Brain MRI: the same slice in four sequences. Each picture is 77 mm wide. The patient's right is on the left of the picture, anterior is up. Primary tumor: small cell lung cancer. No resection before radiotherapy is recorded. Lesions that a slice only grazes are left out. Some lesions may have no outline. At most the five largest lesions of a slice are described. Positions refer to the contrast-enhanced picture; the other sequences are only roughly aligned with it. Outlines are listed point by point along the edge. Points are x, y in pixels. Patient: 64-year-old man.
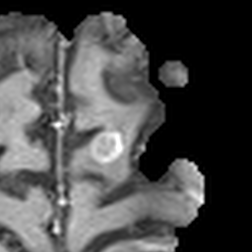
Post-contrast T1-weighted image.
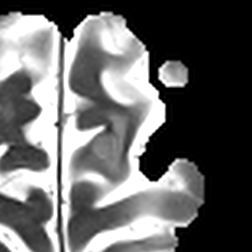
T2-weighted image.
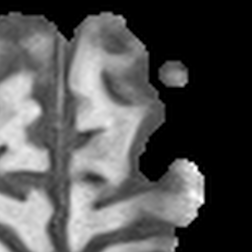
Unenhanced T1-weighted image.
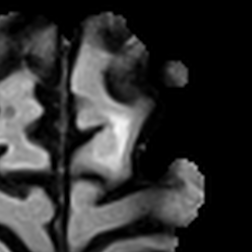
T2 FLAIR image.
An enhancing lesion, 12 × 11 mm, lies in the left frontal lobe. It has a non-enhancing center. Edema of 15 × 7 mm is outlined next to it on this slice. In the picture: outline (105, 129) (116, 130) (126, 140) (126, 154) (118, 162) (95, 162) (90, 157) (91, 139).